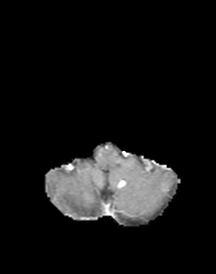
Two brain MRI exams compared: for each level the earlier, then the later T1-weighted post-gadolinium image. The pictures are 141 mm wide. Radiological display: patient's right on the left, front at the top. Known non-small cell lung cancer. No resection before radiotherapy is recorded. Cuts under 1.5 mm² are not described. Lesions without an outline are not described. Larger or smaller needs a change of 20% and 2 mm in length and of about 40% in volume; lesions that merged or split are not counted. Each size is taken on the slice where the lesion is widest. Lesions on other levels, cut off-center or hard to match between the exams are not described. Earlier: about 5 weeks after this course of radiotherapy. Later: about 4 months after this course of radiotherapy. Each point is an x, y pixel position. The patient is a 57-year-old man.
Level 1, earlier: lesion in the left medial cerebellum, 8 mm, (122, 183).
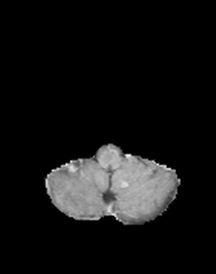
Level 1, later: the lesion in the left medial cerebellum decreased from 8 to 6 mm (volume 0.24 to 0.09 mL), (124, 184).
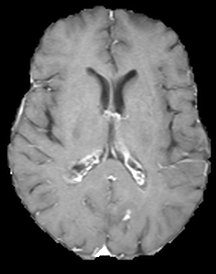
Level 2, earlier: lesion in the left parieto-occipital region, 10 mm, (128, 213).
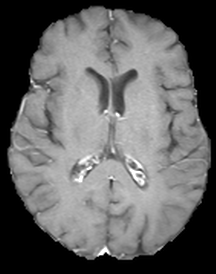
Level 2, later: the lesion in the left parieto-occipital region is not outlined any more (10 mm before).
{"changes": "one smaller, one no longer outlined"}